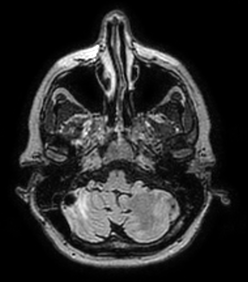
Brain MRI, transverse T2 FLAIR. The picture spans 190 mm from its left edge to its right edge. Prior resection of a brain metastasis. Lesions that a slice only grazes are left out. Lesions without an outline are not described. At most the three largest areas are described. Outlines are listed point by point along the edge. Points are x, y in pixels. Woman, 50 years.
Bright signal of 28 × 17 mm, edema or treatment change, lies around the site of surgery at the surface of the right cerebellar hemisphere. Extent of the bright signal: outline 80,188 86,189 88,192 88,214 89,218 87,220 84,220 81,217 77,218 72,217 71,218 72,221 69,221 67,216 68,210 75,208 77,210 79,208 79,194 77,192.